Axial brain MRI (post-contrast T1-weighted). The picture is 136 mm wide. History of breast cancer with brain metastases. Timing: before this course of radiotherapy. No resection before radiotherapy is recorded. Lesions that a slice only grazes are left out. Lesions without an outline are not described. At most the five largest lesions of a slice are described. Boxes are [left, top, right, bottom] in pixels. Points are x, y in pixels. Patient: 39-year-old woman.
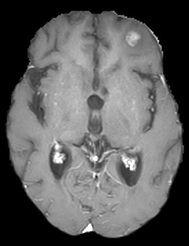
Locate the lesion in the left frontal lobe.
Box [126, 32, 141, 47].
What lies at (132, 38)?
An enhancing metastasis, 12 × 12 mm, lies in the left frontal lobe.